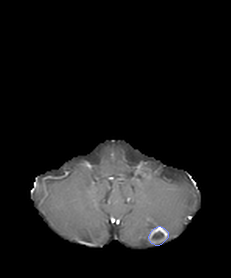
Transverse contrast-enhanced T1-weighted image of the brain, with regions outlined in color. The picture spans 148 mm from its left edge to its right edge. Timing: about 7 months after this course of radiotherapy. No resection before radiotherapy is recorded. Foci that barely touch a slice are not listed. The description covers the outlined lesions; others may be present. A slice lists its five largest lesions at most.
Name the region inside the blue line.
A metastatic lesion in the left cerebellar hemisphere measures 13 × 11 mm.